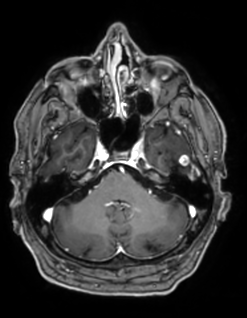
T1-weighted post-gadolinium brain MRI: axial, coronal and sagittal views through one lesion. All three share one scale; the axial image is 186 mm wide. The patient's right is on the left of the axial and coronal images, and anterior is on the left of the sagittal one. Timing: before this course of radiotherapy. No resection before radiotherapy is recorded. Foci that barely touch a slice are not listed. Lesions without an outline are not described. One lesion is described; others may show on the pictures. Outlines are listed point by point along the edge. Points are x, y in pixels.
Axial: 11 × 10 mm, outline 182,154 188,154 190,157 190,164 188,167 180,167 178,164 178,159.
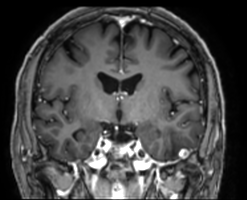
Coronal: 10 × 8 mm, outline 182,147 187,148 191,155 179,159 178,152.
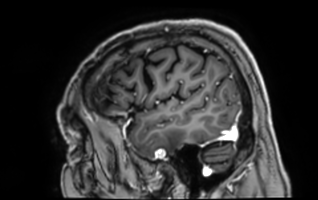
Sagittal: 10 × 9 mm, outline 160,147 163,147 166,150 167,155 165,157 156,158 154,155 154,151.
Findings: There is an enhancing nodule in the left temporal lobe. It measures 11 × 10 mm in the axial plane and 8 mm in total height, with a volume of 0.34 mL.